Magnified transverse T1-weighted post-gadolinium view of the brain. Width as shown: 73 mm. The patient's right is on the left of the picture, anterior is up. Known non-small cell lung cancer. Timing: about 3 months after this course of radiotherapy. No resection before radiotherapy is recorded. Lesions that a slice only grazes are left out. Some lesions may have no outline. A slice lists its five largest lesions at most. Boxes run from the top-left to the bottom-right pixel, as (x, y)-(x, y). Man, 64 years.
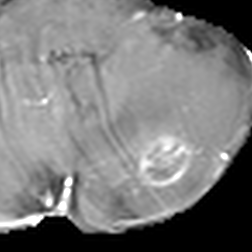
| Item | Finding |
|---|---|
| Lesion 1 | enhancing lesion in the left cerebellar hemisphere, 17 × 15 mm, partly non-enhancing; box (137, 137)-(192, 189) |